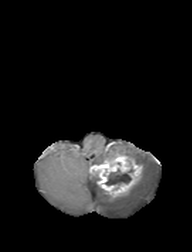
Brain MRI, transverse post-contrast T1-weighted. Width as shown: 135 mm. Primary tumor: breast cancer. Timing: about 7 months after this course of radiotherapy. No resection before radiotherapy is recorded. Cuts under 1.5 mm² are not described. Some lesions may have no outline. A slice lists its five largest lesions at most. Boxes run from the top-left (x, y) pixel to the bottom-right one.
- In the left cerebellar hemisphere there is an enhancing lesion, 38 × 34 mm. Its center does not enhance, in keeping with necrosis. Position: box (89, 150) to (143, 199).